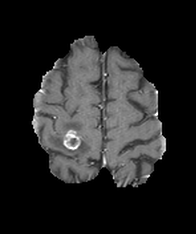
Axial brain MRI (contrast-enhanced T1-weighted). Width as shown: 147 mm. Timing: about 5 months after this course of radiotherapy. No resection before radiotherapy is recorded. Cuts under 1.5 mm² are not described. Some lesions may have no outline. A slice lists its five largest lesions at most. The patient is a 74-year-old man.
- An enhancing lesion in the right frontoparietal region measures 18 × 15 mm. A necrotic, non-enhancing core lies within it.